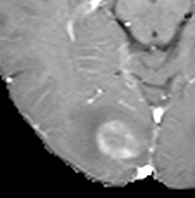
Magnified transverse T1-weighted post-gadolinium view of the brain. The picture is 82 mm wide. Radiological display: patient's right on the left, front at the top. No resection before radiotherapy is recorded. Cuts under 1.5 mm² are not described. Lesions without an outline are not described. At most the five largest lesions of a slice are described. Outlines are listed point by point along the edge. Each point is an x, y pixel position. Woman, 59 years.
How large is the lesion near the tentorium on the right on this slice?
About 21 × 16 mm.
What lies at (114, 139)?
A metastasis near the tentorium on the right measures 21 × 16 mm.
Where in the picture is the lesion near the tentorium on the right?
Outline 113,119 132,128 143,143 142,152 127,162 96,149 96,130.